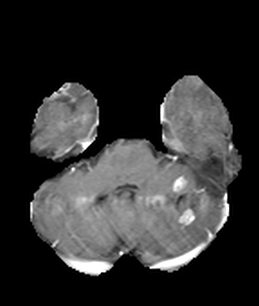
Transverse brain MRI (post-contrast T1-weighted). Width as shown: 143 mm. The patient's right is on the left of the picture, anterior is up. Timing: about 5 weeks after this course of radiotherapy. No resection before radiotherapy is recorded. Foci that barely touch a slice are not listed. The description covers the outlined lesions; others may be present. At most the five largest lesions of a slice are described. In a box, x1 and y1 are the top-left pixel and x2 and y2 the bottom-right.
An enhancing lesion in the left cerebellar hemisphere measures 29 × 10 mm in two parts. Position: parts at box x1=173 y1=175 x2=188 y2=195 and box x1=179 y1=209 x2=196 y2=227.